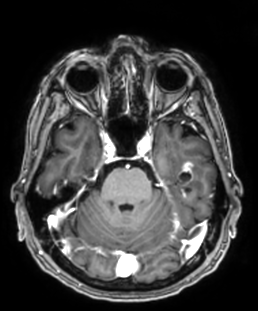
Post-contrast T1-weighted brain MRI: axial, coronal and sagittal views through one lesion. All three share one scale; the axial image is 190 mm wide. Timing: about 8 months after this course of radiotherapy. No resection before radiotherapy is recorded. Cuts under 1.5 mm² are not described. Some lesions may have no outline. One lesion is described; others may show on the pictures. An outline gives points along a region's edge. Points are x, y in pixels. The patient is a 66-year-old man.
Axial: 20 × 14 mm, outline (184, 160) (191, 160) (194, 163) (194, 181) (188, 185) (181, 185) (176, 177).
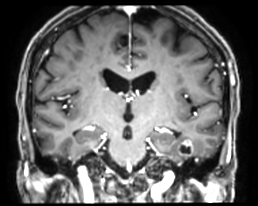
Coronal: 15 × 13 mm, outline (186, 139) (193, 141) (194, 153) (186, 159) (179, 156) (176, 149) (179, 143).
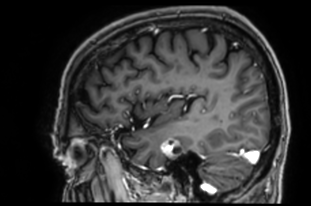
Sagittal: 20 × 15 mm, outline (169, 137) (178, 140) (186, 153) (179, 155) (175, 159) (170, 159) (160, 152) (160, 143).
- The images show an enhancing metastasis in the left temporal lobe.
- It measures 20 × 14 mm in the axial plane and 16 mm in total height, with a volume of 1.6 mL.
- The non-enhancing core makes up 18% of its volume.